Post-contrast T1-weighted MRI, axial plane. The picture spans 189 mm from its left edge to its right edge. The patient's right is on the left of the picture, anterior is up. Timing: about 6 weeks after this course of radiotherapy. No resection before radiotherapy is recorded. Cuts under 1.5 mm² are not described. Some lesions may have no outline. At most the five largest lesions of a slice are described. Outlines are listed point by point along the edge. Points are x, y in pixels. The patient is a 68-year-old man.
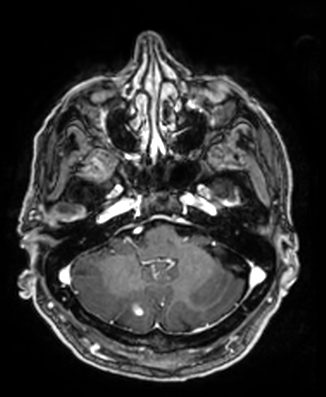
- A metastasis, 11 × 8 mm, lies in the right cerebellar hemisphere. In the picture: outline 132,301 138,301 141,303 145,310 144,317 133,316 131,312.